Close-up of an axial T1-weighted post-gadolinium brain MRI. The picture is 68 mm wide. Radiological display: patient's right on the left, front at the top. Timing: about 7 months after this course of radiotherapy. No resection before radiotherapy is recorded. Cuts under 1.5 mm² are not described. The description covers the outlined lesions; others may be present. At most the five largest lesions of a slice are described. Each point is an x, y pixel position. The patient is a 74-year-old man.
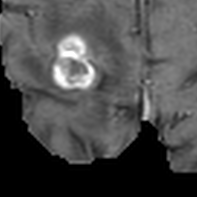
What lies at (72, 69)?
In the right frontoparietal region there is a metastasis, 20 × 16 mm.
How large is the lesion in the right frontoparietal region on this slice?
About 20 × 16 mm.